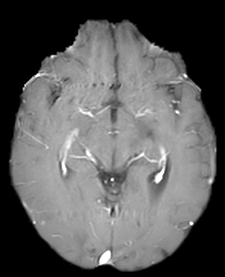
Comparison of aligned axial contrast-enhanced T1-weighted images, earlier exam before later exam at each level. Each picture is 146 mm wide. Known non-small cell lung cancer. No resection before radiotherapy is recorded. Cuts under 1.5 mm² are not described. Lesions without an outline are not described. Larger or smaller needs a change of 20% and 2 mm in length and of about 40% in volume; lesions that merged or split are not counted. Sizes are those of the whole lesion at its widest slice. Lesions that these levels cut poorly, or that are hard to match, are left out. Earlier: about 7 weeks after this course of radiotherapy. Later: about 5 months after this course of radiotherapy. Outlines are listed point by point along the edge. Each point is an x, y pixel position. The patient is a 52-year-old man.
Level 1, earlier: no lesion outlined.
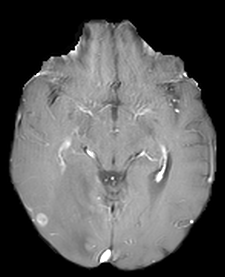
Level 1, later: the lesion in the right temporo-occipital region was not there before and measures 12 mm.
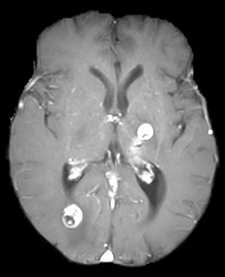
Level 2, earlier: lesion in the right parieto-occipital region, 17 mm.
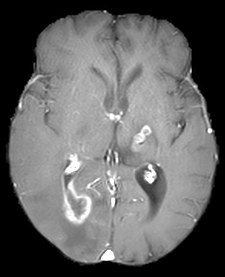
Level 2, later: the lesion in the right parieto-occipital region has grown from 17 to 32 mm.
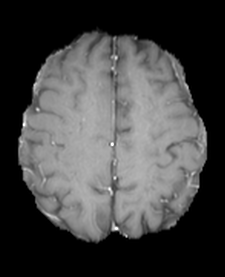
Level 3, earlier: no lesion outlined.
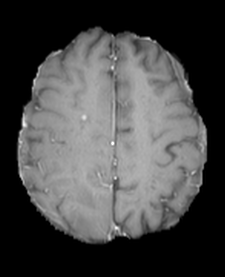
Level 3, later: the lesion in the right frontal lobe has newly appeared (6 mm), outline 85,114 87,115 87,121 82,122 80,115.
{"changes": "one larger, two new"}